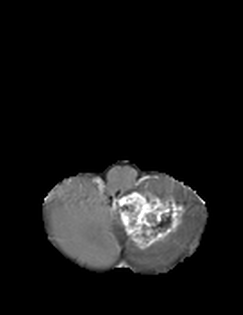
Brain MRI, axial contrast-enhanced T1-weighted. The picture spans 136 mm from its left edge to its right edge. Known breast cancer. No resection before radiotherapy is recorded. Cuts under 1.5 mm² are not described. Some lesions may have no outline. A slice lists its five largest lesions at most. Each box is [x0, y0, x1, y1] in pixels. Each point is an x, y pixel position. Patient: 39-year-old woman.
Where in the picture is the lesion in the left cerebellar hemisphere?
Box [111, 192, 185, 250].
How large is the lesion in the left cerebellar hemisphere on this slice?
About 41 × 32 mm.
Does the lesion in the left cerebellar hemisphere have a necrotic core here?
Yes, a necrotic core is outlined in it.